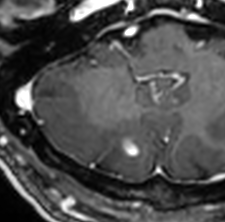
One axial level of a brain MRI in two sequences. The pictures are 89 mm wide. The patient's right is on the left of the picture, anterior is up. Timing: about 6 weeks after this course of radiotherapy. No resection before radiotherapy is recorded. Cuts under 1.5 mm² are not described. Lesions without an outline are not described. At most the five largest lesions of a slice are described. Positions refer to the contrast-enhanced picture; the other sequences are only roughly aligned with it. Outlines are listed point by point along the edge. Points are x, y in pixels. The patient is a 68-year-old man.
Contrast-enhanced T1-weighted image.
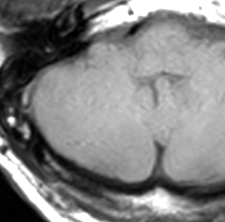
Pre-contrast T1-weighted image.
In the right cerebellar hemisphere there is an enhancing metastasis, 11 × 8 mm. Location in the picture: outline (122, 135) (132, 135) (135, 138) (140, 146) (139, 158) (126, 158) (123, 155) (120, 149) (120, 136).